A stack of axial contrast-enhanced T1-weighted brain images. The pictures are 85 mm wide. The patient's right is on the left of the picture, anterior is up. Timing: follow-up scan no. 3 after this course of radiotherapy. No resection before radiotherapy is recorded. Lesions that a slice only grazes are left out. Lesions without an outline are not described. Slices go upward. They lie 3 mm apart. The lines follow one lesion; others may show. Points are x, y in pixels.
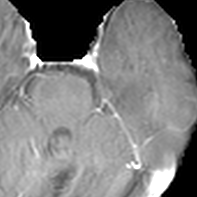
Slice 1: the lesion has no outline here.
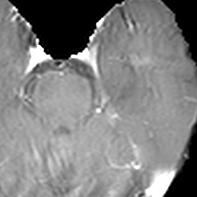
Slice 2: 7 × 4 mm, faint, (110, 115).
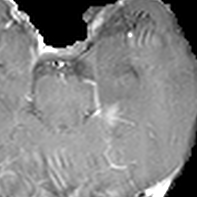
Slice 3: 10 × 8 mm, (111, 113).
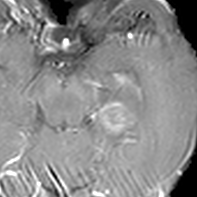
Slice 4: 15 × 14 mm, (115, 117).
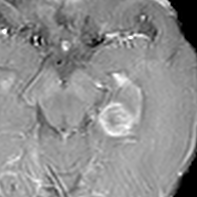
Slice 5: 30 × 23 mm, (121, 118).
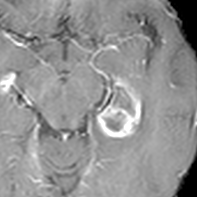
Slice 6: 29 × 24 mm, with a necrotic core, (123, 116).
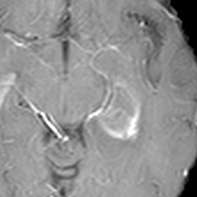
Slice 7: 25 × 21 mm, with a necrotic core, (120, 117).
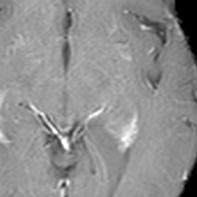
Slice 8: 16 × 9 mm, faint, (117, 127).
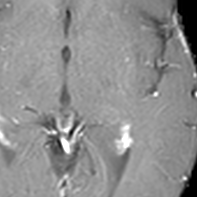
Slice 9: the lesion has no outline here.
Findings: The images show a metastasis in the left cerebral hemisphere. It measures 30 × 23 mm in the axial plane and 20 mm in total height, with a volume of 3.9 mL. The non-enhancing core makes up 12% of its volume.